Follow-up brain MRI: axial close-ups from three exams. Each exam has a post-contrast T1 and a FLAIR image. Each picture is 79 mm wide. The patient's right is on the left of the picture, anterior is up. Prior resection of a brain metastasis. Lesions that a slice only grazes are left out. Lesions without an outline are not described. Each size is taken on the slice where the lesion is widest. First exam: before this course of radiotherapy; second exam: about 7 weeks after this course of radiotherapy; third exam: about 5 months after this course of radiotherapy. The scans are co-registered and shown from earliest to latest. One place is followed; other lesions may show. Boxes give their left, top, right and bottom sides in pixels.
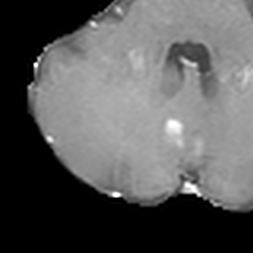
First exam: 10 × 8 mm, 0.30 mL, box left=162, top=117, right=184, bottom=146.
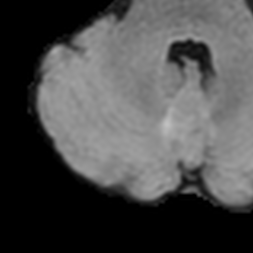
First exam, FLAIR: no edema outlined at this level.
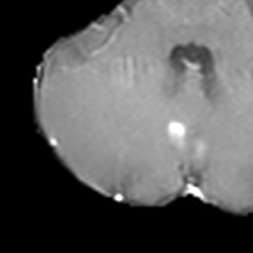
Second exam: 10 × 7 mm, 0.47 mL, box left=168, top=120, right=188, bottom=146.
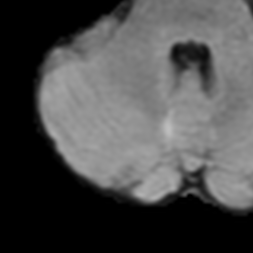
Second exam, FLAIR: edema 8 × 3 mm at this level, 0.21 mL in all.
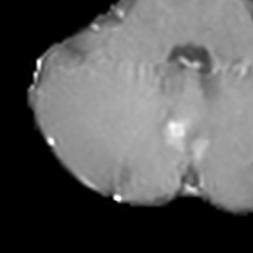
Third exam: 12 × 10 mm, 0.78 mL, box left=161, top=117, right=191, bottom=152.
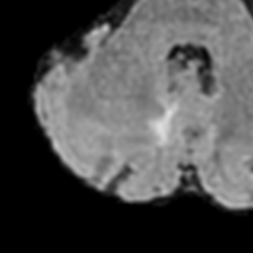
Third exam, FLAIR: edema 10 × 5 mm at this level, 0.39 mL in all.
Findings: The images follow a metastasis in the right medial cerebellum. On the second exam, it measures 10 mm against 10 mm before (volume 0.30 to 0.47 mL). On the third exam, it measures 12 mm against 10 mm before (volume 0.47 to 0.78 mL).